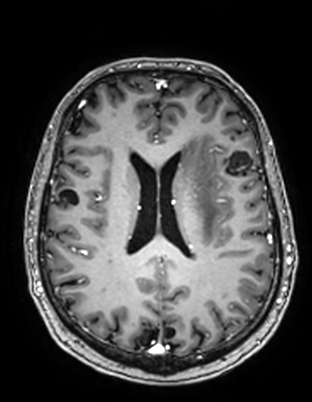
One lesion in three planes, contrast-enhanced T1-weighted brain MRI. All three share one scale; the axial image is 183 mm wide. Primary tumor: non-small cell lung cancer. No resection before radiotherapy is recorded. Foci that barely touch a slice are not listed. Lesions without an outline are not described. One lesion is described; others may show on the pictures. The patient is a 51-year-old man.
Axial: 15 × 11 mm, faint.
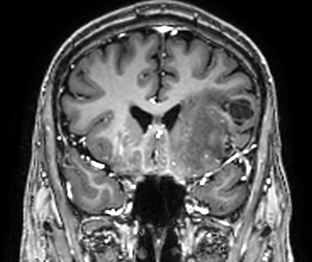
Coronal: 12 × 9 mm, faint.
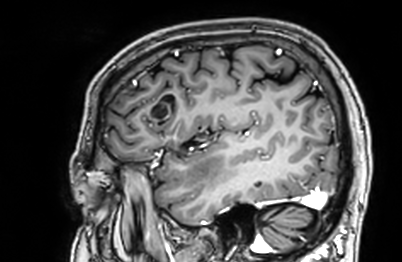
Sagittal: 12 × 11 mm, faint.
{"lesion": "largely non-enhancing lesion in the left frontal lobe", "size": "15 × 11 mm axial, 9 mm high, 0.61 mL", "necrotic core": "66%"}